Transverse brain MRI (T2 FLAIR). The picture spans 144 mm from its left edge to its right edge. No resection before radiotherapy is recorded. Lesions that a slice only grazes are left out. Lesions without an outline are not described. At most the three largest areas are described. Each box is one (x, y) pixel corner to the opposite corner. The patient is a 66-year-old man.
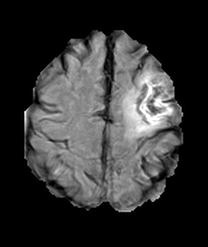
An area of bright signal 32 × 18 mm across, edema or treatment change, touches no outlined lesion on this slice. Extent of the bright signal: box (122, 95) to (149, 141).